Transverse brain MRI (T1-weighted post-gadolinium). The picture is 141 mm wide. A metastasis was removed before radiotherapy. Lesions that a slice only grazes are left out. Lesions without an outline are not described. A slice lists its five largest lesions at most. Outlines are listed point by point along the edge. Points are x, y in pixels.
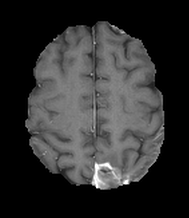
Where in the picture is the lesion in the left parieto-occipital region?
Outline 96,160 111,162 124,174 127,174 124,183 116,189 108,190 95,187 91,181 93,179 93,162.
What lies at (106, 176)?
There is enhancing tissue at the site of surgery in the left parieto-occipital region, measuring 28 × 24 mm. Its center does not enhance.